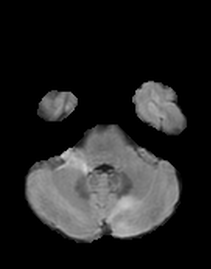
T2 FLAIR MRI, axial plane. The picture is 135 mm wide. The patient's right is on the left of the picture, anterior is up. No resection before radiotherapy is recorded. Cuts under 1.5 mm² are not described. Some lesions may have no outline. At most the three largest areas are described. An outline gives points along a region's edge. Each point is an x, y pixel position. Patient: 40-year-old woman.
An area of bright signal 15 × 8 mm across, edema or treatment change, touches no outlined lesion on this slice. Extent of the bright signal: outline 124,198 129,198 132,200 131,208 129,210 124,210 113,215 112,212 114,208. Bright signal of 11 × 6 mm, edema or treatment change, borders a 13 × 11 mm lesion in the right cerebellar hemisphere. Extent of the bright signal: outline 78,159 89,169 87,174 75,165.